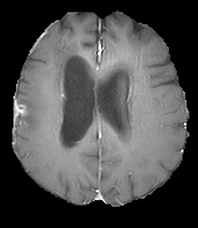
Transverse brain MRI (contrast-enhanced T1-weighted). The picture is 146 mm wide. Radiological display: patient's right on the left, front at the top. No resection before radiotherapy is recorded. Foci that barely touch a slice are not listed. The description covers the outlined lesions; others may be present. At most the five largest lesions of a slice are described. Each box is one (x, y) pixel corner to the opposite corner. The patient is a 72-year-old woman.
There is an enhancing lesion in the right frontoparietal region, measuring 10 × 8 mm. Position: box (15, 104) to (28, 114).